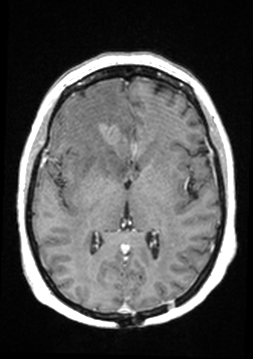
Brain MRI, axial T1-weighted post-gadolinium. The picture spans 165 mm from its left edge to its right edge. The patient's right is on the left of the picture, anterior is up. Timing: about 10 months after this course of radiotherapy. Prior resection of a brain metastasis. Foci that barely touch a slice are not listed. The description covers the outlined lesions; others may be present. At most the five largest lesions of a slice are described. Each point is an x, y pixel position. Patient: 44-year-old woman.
Findings: There is an enhancing metastasis in the right cerebral hemisphere, measuring 20 × 14 mm. In the picture: (110, 133).
Impression: Enhancing metastasis in the right cerebral hemisphere.